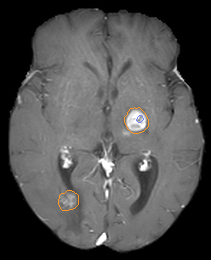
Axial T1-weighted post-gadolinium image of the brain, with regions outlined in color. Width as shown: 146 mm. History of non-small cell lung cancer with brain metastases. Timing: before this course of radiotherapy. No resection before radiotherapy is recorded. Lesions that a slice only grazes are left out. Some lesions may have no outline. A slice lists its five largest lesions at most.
Orange: tumor; blue: necrotic core.
{"outlined lesions": 2, "lesion 1": "lesion in the right parieto-occipital region, 15 × 13 mm, faint", "lesion 2": "enhancing metastasis in the left deep gray matter, 18 × 17 mm, small non-enhancing parts"}